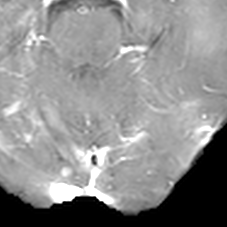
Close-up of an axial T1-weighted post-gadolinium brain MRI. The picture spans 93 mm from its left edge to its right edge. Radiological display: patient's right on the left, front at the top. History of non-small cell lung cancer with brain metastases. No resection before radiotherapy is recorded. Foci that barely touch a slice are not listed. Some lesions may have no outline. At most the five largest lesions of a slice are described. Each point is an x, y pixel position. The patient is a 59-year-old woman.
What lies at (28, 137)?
Near the tentorium on the right there is an enhancing lesion, 4 mm.